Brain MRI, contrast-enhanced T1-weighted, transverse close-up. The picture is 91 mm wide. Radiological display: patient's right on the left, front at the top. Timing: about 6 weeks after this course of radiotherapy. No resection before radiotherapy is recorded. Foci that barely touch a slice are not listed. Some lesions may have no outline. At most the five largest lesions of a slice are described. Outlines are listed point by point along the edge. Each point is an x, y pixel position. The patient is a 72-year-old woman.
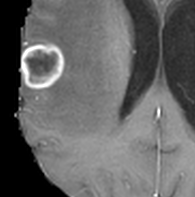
- An enhancing mass in the right frontoparietal region measures 25 × 22 mm. It has a non-enhancing center. In the picture: outline 48,39 63,48 64,73 51,87 29,89 21,78 21,57 27,47.